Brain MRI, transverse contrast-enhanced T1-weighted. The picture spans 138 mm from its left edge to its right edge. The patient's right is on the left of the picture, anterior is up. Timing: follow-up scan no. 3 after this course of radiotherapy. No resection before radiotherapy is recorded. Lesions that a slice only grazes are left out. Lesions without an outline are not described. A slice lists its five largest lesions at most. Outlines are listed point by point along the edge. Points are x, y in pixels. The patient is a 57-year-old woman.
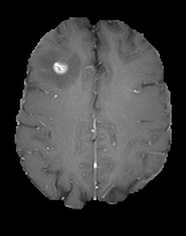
- An enhancing metastasis, 12 × 10 mm, lies in the right frontal lobe. In the picture: outline 55,62 68,64 68,71 63,75 55,74 52,69 52,65.